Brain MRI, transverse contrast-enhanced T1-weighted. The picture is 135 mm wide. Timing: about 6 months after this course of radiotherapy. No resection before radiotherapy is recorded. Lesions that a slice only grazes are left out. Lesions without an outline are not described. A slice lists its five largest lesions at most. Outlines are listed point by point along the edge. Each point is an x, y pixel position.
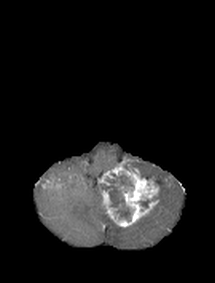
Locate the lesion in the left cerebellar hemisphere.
Outline 122,162 126,167 139,168 146,178 156,177 161,190 157,207 128,227 120,227 107,217 97,182 100,174.
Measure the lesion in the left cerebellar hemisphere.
About 41 × 39 mm.
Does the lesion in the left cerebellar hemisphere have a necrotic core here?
Yes, a necrotic core is outlined in it.